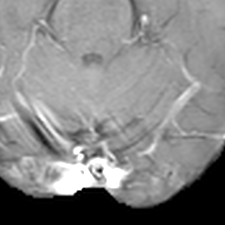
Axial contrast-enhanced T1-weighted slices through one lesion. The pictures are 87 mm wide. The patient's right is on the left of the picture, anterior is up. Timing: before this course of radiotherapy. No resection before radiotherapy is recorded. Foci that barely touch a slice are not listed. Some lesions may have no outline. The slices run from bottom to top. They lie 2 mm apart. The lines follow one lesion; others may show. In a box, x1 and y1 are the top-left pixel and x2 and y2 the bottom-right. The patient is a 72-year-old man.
Slice 1: the lesion has no outline here.
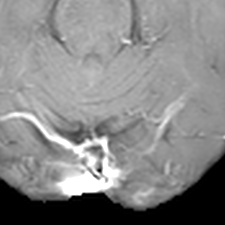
Slice 2: 11 × 7 mm, box x1=131 y1=185 x2=156 y2=206.
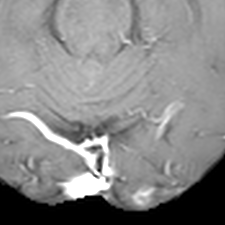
Slice 3: 12 × 9 mm, box x1=131 y1=185 x2=157 y2=208.
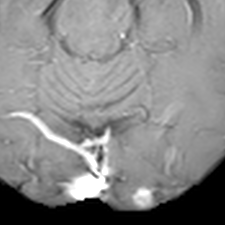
Slice 4: 10 × 10 mm, box x1=131 y1=185 x2=154 y2=208.
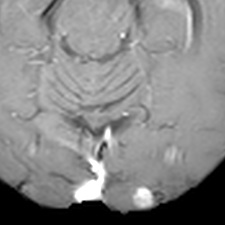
Slice 5: 10 × 10 mm, box x1=131 y1=185 x2=156 y2=208.
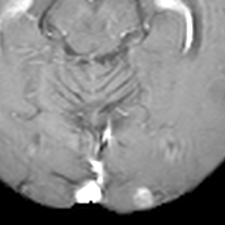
Slice 6: 11 × 10 mm, box x1=131 y1=185 x2=159 y2=211.
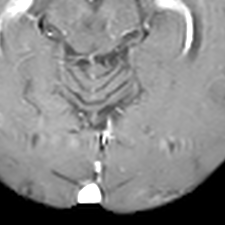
Slice 7: the lesion has no outline here.
- There is an enhancing nodule in the left occipital lobe.
- Overall size: 12 × 9 mm axially, 11 mm craniocaudally; volume 0.66 mL.